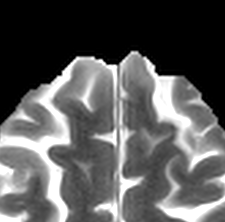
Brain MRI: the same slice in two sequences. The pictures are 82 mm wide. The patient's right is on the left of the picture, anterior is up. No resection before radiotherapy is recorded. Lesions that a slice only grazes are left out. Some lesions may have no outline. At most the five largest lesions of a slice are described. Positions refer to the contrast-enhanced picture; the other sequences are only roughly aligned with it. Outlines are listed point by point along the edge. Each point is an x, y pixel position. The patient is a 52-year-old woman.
T2-weighted image.
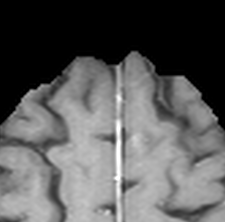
Post-contrast T1-weighted image.
{"lesion 1": "poorly enhancing lesion in the left frontal lobe, 8 × 5 mm, edema 6 × 3 mm beside it; outline 139,130 144,137 147,149 143,153 136,152 133,148 133,134"}